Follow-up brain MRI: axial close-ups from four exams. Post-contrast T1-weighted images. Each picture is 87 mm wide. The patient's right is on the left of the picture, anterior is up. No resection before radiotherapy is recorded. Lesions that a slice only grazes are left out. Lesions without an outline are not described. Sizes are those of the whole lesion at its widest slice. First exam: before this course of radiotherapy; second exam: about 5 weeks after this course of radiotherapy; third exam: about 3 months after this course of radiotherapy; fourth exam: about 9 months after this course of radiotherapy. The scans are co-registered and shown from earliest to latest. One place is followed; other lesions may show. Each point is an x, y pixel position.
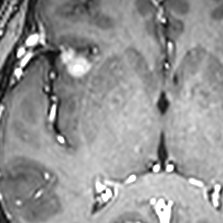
First exam: 16 × 10 mm, 0.78 mL, (77, 66).
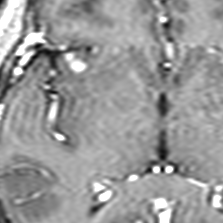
Second exam: 12 × 8 mm, 0.32 mL, (78, 65).
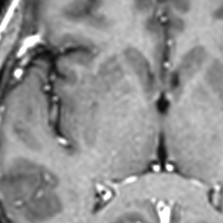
Third exam: 6 × 5 mm, 0.05 mL, (77, 67).
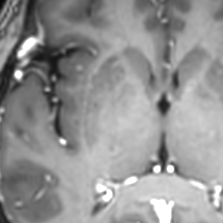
Fourth exam: 4 mm, 0.02 mL, faint, (79, 66).
A metastasis in the right fronto-insular region is followed. On the second exam, it decreased from 16 to 12 mm (volume 0.78 to 0.32 mL). On the third exam, it has shrunk from 12 to 6 mm (volume 0.32 to 0.05 mL). On the fourth exam, it measures 4 mm against 6 mm before (volume 0.05 to 0.02 mL).